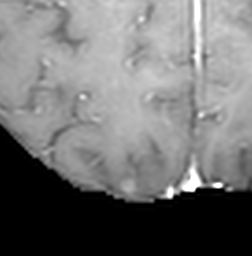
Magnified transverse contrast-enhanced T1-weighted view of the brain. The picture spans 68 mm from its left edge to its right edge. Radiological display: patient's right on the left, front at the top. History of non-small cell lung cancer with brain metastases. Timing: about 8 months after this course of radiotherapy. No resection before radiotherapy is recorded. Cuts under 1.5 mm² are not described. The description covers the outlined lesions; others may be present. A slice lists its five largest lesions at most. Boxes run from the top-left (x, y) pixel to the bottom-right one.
- A lesion at the surface of the right parieto-occipital region measures 5 × 4 mm. Its enhancement is faint at this level. In the picture: box (121, 177) to (136, 195).